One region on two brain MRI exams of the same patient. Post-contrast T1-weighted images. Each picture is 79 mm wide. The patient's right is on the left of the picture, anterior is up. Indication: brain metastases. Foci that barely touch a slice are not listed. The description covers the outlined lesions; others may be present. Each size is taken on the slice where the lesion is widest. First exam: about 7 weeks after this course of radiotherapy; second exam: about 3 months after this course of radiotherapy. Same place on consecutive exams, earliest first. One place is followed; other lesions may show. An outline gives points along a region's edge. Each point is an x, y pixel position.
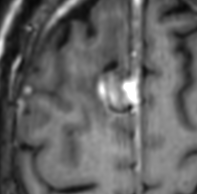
First exam: 29 × 22 mm, 7.7 mL, faint, outline 97,58 115,60 137,77 137,105 117,125 97,122 78,98 80,80.
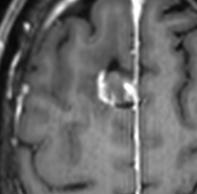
Second exam: 21 × 14 mm, 1.6 mL, outline 102,69 108,75 117,71 133,84 136,95 133,111 120,114 100,100 98,78.
A metastasis in the right frontal lobe is followed. On the second exam, it decreased from 29 to 21 mm.